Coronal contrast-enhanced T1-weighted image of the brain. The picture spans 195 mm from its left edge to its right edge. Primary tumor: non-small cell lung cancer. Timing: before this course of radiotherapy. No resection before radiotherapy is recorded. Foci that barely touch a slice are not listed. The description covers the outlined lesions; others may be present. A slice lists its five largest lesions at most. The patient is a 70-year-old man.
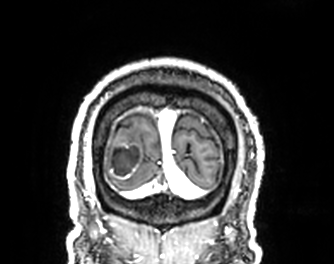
Findings: A ring-enhancing lesion in the right parieto-occipital region measures 22 × 20 mm. It enhances as a rim around a necrotic center.
Impression: Ring-enhancing lesion in the right parieto-occipital region.